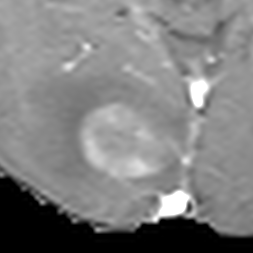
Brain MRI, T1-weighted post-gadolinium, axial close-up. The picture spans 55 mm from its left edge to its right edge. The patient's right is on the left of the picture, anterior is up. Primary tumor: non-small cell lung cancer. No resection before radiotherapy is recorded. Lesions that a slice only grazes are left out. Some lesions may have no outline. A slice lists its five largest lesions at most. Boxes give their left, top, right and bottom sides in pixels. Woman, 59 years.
Findings: Near the tentorium on the right there is an enhancing lesion, 22 × 16 mm. Position: box left=76, top=103, right=173, bottom=180.
Impression: Enhancing mass near the tentorium on the right.